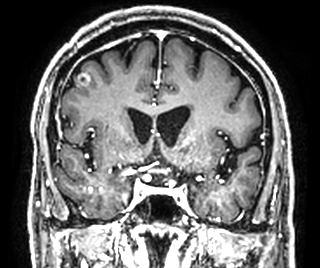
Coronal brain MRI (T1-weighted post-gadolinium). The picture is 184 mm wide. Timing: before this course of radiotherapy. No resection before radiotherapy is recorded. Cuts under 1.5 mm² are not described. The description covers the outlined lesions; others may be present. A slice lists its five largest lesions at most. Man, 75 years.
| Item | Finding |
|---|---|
| Lesion 1 | metastasis in the right frontal lobe, 10 × 9 mm, small non-enhancing parts |